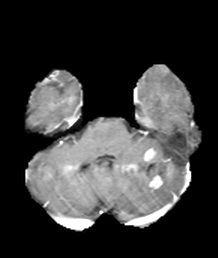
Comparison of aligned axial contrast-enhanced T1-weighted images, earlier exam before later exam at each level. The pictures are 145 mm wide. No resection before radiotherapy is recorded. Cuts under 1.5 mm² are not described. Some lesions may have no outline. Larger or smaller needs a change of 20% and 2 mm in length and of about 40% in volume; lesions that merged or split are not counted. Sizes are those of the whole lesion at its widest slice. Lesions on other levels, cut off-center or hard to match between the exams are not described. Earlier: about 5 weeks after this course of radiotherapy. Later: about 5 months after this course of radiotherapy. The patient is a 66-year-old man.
Level 1, earlier: lesion in the left cerebellar hemisphere, 29 mm.
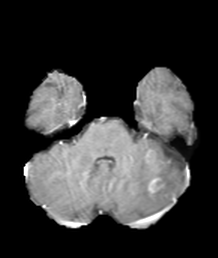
Level 1, later: the lesion in the left cerebellar hemisphere has a volume of 2.2 mL, previously 2.1 mL.
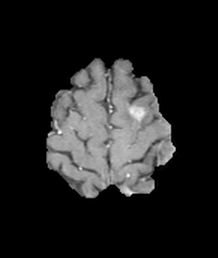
Level 2, earlier: lesion in the left frontal region, 14 mm.
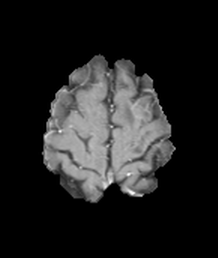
Level 2, later: the lesion in the left frontal region measures 16 mm against 14 mm before (volume 0.89 to 0.41 mL).
- Outlined metastases on the whole exam: two earlier, three now.
- Their volume is 2.6 mL, previously 3.0 mL.